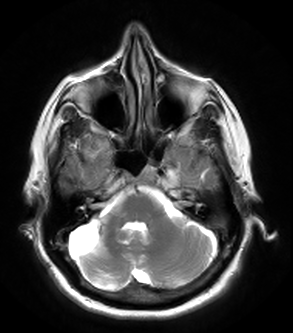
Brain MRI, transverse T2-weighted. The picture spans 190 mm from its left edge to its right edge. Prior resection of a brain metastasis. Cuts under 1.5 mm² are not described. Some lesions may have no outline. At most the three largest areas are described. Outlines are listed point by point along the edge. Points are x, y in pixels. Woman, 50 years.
{"edema 1": "33 × 11 mm; outline (106, 214) (111, 216) (111, 222) (107, 229) (108, 248) (96, 256) (97, 261) (91, 262) (85, 259) (90, 253) (98, 251) (103, 244) (100, 232) (103, 227) (103, 217)"}